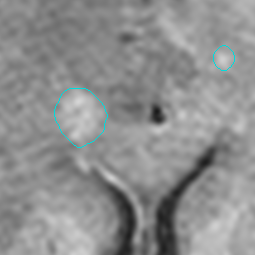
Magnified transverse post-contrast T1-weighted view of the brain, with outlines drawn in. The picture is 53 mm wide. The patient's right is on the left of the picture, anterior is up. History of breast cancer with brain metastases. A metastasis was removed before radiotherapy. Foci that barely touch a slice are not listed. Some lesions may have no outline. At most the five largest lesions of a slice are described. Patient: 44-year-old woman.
Cyan: tumor.
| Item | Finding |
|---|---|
| Lesion 1 | enhancing lesion in the right cerebral hemisphere, 12 × 11 mm |
| Lesion 2 | lesion in the left frontal lobe, 5 × 4 mm, faint |